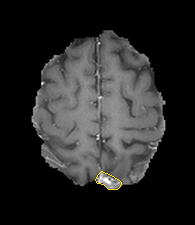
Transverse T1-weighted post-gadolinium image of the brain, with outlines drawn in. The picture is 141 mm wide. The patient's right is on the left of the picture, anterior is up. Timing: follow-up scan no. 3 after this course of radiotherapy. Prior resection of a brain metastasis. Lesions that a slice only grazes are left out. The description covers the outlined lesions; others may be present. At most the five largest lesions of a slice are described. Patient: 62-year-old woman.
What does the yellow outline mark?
Enhancing tissue at the site of surgery, 18 × 11 mm, lies in the left parietal lobe.